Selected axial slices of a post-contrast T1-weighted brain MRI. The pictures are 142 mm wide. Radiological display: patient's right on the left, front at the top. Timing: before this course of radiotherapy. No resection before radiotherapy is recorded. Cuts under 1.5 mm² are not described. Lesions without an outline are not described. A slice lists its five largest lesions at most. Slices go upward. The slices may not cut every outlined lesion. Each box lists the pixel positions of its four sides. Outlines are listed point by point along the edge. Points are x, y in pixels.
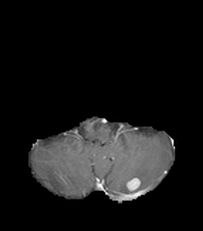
Slice 1: Metastatic lesion in the left cerebellar hemisphere, 12 × 9 mm.
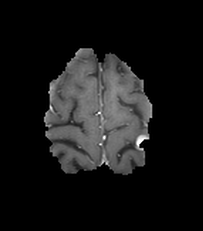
Slice 2: Enhancing lesion in the left frontoparietal region, 12 × 8 mm.
Two metastases are outlined on this exam, with a total volume of 1.1 mL. The largest by volume lies in the left cerebellar hemisphere and measures 12 × 9 mm. One lies above the tentorium and one below it.